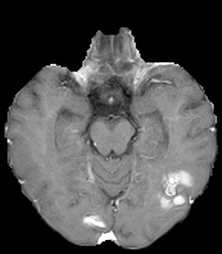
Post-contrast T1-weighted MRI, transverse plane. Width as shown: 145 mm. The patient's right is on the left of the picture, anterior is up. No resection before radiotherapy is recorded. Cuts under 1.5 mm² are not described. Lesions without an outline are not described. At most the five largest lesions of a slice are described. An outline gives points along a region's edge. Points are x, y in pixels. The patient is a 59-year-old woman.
- There is a metastatic lesion in the left temporo-occipital region, measuring 17 × 13 mm. Location in the picture: outline (173, 175) (180, 179) (183, 185) (183, 191) (179, 195) (178, 198) (166, 199) (163, 196) (163, 186) (165, 182).